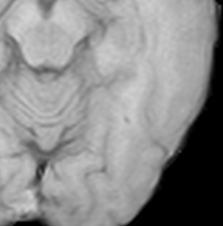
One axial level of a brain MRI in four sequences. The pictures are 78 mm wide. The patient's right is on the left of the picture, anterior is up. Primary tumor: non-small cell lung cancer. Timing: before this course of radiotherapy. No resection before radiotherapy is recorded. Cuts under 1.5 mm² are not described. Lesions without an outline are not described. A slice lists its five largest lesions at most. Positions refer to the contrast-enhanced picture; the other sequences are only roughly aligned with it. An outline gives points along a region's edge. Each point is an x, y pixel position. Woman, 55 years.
Unenhanced T1-weighted image.
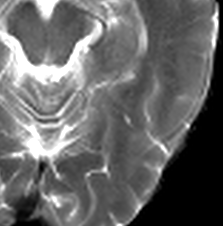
T2-weighted image.
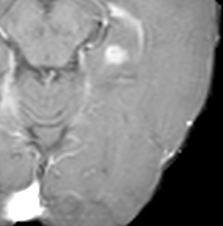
T1-weighted post-gadolinium image.
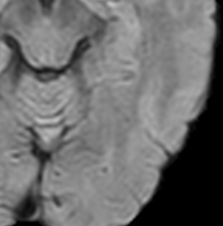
T2 FLAIR image.
Findings: An enhancing metastasis in the left temporal lobe measures 10 × 9 mm. Edema of 10 × 4 mm is outlined next to it on this slice. Location in the picture: outline (111, 44) (121, 45) (130, 54) (130, 64) (127, 67) (110, 68) (104, 64) (104, 50).
Impression: Enhancing nodule in the left temporal lobe.